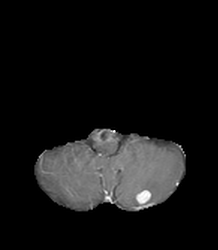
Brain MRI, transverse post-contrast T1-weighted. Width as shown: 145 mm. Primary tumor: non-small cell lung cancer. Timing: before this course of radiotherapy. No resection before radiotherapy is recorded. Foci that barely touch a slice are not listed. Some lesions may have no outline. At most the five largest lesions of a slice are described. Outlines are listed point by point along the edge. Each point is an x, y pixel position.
There is an enhancing metastasis in the left cerebellar hemisphere, measuring 12 × 9 mm. In the picture: outline 143,190 149,190 151,192 151,198 146,204 137,204 136,195.